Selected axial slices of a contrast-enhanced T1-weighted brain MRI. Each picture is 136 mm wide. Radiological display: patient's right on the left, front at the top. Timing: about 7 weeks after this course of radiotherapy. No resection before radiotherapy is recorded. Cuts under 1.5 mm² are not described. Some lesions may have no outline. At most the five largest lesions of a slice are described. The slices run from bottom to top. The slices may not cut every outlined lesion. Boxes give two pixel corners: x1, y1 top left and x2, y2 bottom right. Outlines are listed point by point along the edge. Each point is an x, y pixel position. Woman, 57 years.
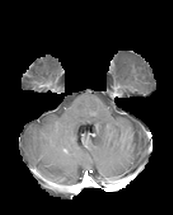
Slice 1: Enhancing lesion in the right cerebellar hemisphere, 6 × 4 mm, (65, 151).
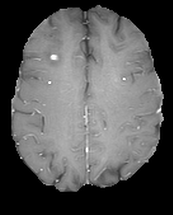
Slice 2: Enhancing metastasis in the right frontal lobe, 9 × 7 mm, (53, 56).
{"metastases": "2, total 0.45 mL", "largest by volume": "9 × 7 mm in the right frontal lobe", "compartments": "1 supratentorial, 1 infratentorial"}